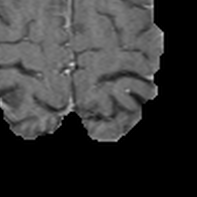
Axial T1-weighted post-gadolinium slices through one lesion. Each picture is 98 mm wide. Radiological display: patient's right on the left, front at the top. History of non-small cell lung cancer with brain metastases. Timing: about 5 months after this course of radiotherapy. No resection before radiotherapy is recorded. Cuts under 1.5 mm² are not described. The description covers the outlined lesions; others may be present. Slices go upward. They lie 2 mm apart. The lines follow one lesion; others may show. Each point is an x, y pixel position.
Slice 1: the lesion has no outline here.
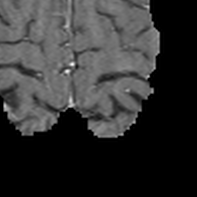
Slice 2: 4 mm, faint, (128, 66).
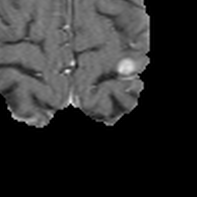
Slice 3: 12 × 10 mm, (126, 66).
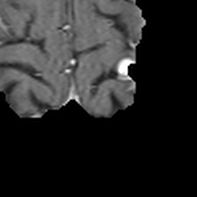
Slice 4: 12 × 9 mm, (122, 67).
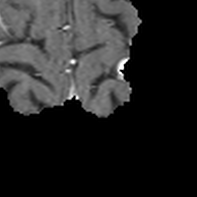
Slice 5: 12 × 6 mm, (119, 65).
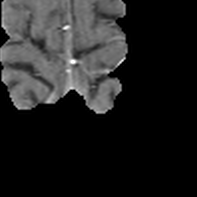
Slice 6: the lesion has no outline here.
{"lesion": "metastasis in the left frontoparietal region", "size": "12 × 10 mm axial, 8 mm high, 0.40 mL"}